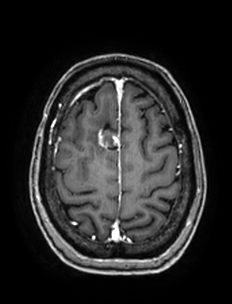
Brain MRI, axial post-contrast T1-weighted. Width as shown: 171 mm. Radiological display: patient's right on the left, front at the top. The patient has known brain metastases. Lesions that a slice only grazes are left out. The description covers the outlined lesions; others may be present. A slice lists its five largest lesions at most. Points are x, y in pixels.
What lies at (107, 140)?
An enhancing mass, 21 × 15 mm, lies in the right frontal lobe. It is ring-enhancing with central necrosis.
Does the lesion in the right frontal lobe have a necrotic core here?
Yes, a necrotic core is outlined in it.